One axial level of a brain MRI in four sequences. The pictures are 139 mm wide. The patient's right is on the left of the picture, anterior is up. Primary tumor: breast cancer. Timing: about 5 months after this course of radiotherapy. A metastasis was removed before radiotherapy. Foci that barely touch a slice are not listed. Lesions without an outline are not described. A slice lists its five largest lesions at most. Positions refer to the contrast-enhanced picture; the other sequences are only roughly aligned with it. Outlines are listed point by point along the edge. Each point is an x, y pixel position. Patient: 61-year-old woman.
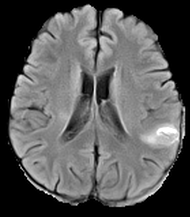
FLAIR image.
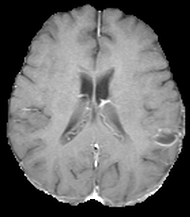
Contrast-enhanced T1-weighted image.
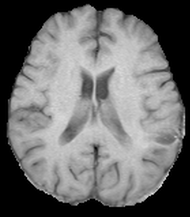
Pre-contrast T1-weighted image.
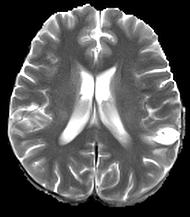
T2-weighted image.
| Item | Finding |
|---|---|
| Lesion 1 | outlined tissue at the site of surgery in the left temporoparietal region, 21 × 15 mm, faint, edema 17 × 10 mm beside it; outline (157, 128) (167, 128) (168, 131) (167, 132) (160, 132) (156, 138) (157, 141) (164, 144) (169, 144) (174, 139) (175, 136) (178, 135) (179, 139) (177, 143) (173, 147) (161, 147) (155, 145) (152, 142) (151, 136) |